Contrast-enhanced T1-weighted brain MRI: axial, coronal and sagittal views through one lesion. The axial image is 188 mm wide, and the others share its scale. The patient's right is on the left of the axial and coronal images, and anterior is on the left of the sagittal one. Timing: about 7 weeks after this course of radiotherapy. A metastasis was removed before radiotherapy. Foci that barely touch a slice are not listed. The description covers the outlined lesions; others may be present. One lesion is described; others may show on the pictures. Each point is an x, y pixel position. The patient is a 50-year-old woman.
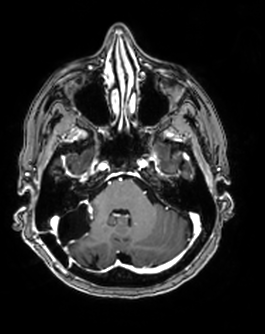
Axial: 14 mm long and up to 5 mm thick, (90, 208).
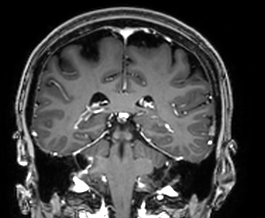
Coronal: 10 × 7 mm, (90, 158).
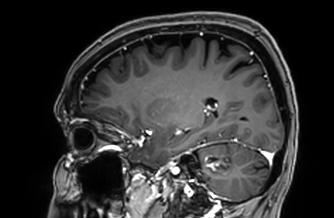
Sagittal: 14 mm long and up to 5 mm thick, (211, 165).
- The images show enhancing tissue at the operated site over the right cerebellar hemisphere.
- It extends over 14 mm in the axial plane and 12 mm in height; volume 0.29 mL.